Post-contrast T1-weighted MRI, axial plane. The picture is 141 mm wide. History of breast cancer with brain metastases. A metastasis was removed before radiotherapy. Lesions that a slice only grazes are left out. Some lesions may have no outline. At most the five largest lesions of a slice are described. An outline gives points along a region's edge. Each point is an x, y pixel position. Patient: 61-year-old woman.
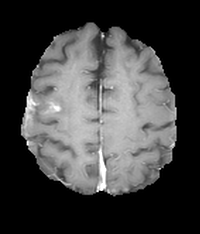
There is outlined tissue at the site of surgery over the right frontoparietal region, measuring 22 × 12 mm. It is faint on this slice. In the picture: outline (56, 99) (59, 99) (61, 101) (64, 107) (64, 110) (61, 114) (59, 115) (54, 115) (52, 113) (48, 115) (34, 114) (34, 110) (36, 108) (36, 104) (38, 102) (46, 100) (54, 101).